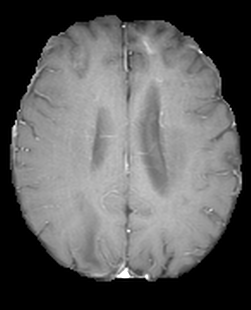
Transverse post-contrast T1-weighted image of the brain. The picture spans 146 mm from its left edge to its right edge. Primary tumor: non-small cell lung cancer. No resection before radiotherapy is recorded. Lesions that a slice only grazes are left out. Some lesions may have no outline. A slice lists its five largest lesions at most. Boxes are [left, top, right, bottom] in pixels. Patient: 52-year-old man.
- A metastatic lesion in the left frontal lobe measures 11 × 5 mm. Location in the picture: box [142, 39, 154, 56].
- There is a poorly enhancing lesion in the left frontal lobe, measuring 4 mm. In the picture: box [157, 77, 164, 82].